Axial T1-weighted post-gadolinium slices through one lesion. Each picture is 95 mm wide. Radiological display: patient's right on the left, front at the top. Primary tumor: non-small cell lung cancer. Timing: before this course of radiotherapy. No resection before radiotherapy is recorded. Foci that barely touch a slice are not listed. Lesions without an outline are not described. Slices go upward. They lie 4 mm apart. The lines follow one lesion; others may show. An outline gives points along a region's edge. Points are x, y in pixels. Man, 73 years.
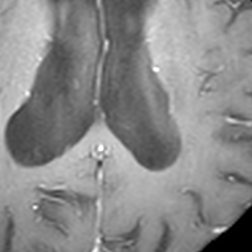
Slice 1: the lesion has no outline here.
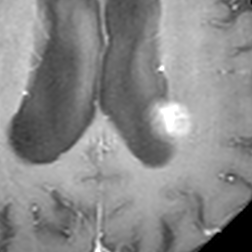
Slice 2: 17 × 14 mm, with a necrotic core, outline 169,100 185,103 193,115 192,132 180,140 161,134 153,123 153,108.
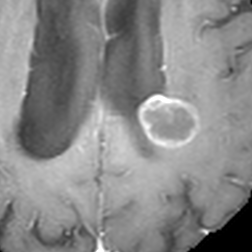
Slice 3: 25 × 21 mm, with a necrotic core, outline 155,92 199,108 202,132 189,146 164,151 145,139 135,114.
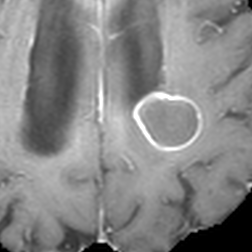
Slice 4: 28 × 23 mm, with a necrotic core, outline 151,91 182,93 201,108 204,131 190,148 162,154 145,139 130,114.
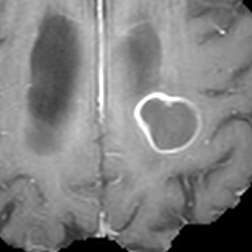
Slice 5: 28 × 24 mm, with a necrotic core, outline 151,92 177,94 198,106 203,131 194,146 169,156 150,149 134,122 134,106.
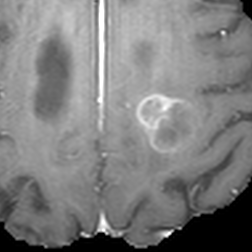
Slice 6: 25 × 23 mm, with a necrotic core, outline 154,92 187,100 198,117 194,138 176,153 153,150 137,123 140,100.
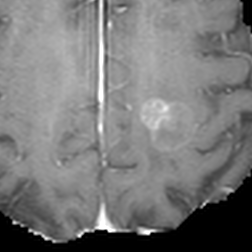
Slice 7: 22 × 18 mm, with a necrotic core, outline 154,96 179,103 194,120 190,139 173,154 151,140 139,117.
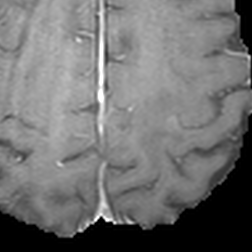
Slice 8: the lesion has no outline here.
There is a ring-enhancing lesion in the left frontoparietal region. Overall size: 28 × 24 mm axially, 26 mm craniocaudally; volume 8.6 mL. The non-enhancing core makes up 52% of its volume.